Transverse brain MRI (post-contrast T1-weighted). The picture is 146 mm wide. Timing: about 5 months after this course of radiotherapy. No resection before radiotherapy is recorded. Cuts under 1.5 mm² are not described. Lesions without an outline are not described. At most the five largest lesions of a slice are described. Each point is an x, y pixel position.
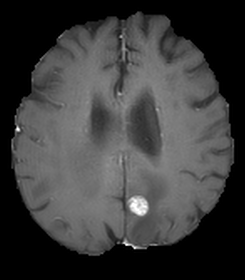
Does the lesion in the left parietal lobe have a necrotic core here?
No necrotic core is outlined in it.
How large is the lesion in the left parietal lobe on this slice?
About 15 × 13 mm.
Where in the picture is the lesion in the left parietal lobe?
(137, 204).